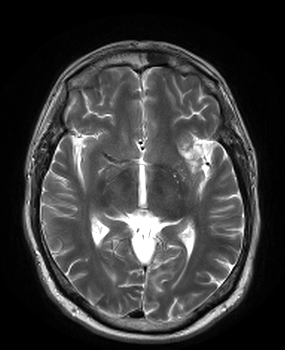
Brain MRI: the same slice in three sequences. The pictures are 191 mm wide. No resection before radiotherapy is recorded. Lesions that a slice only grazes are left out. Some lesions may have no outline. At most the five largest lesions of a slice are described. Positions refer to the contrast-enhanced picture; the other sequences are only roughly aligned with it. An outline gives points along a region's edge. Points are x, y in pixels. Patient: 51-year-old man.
T2-weighted image.
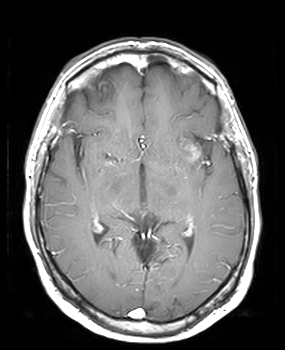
T1-weighted post-gadolinium image.
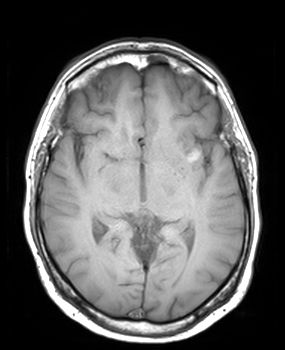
Unenhanced T1-weighted image.
A metastasis, 20 × 12 mm, lies in the left subinsular region. Surrounding edema measures 31 × 20 mm on this slice. Location in the picture: outline 181,136 192,140 198,149 201,151 201,156 195,162 190,162 187,157 190,156 191,154 189,152 183,150 178,145.